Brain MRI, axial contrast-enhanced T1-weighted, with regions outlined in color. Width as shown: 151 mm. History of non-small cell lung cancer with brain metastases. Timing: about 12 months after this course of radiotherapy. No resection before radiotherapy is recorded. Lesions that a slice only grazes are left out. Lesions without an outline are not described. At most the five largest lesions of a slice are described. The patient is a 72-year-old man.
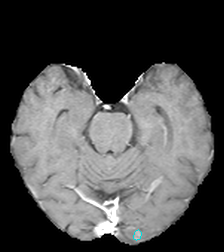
Cyan: tumor.
A poorly enhancing lesion in the left occipital lobe measures 7 × 5 mm.